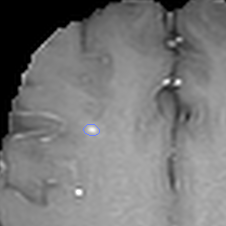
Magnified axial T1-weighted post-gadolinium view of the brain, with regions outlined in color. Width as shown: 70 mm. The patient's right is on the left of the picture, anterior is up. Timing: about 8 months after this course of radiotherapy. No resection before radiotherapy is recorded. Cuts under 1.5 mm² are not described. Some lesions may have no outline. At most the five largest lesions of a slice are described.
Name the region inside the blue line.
There is a metastasis in the right frontal lobe, measuring 5 mm.